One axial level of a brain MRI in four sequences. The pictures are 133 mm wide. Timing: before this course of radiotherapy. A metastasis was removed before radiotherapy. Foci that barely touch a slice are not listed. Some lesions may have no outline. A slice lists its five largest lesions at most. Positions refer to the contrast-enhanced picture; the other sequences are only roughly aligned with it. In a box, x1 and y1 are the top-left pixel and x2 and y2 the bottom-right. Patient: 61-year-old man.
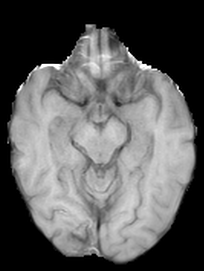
Unenhanced T1-weighted image.
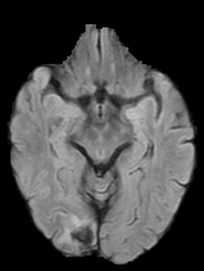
FLAIR image.
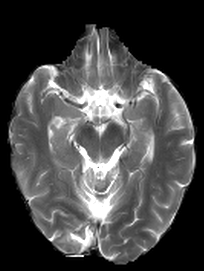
T2-weighted image.
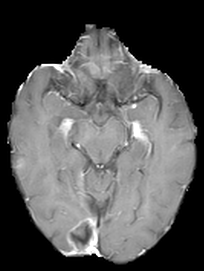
T1-weighted post-gadolinium image.
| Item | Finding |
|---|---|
| Lesion 1 | enhancing tissue at the site of surgery in the right occipital lobe, 27 × 19 mm, non-enhancing center, edema 21 × 7 mm beside it; box x1=66 y1=217 x2=97 y2=254 |